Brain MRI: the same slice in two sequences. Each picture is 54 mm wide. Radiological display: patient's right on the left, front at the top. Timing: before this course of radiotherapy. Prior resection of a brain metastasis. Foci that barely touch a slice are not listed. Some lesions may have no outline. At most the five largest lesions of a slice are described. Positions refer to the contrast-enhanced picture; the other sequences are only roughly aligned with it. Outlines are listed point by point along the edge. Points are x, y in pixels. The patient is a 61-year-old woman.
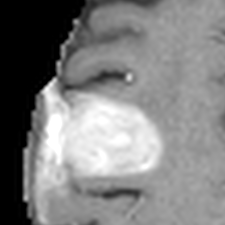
T1-weighted post-gadolinium image.
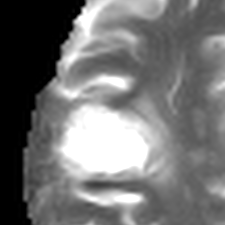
T2-weighted image.
{"lesion 1": "enhancing tissue at the site of surgery in the right frontoparietal region, 36 × 28 mm, edema 28 × 21 mm beside it; outline (91, 85) (161, 118) (171, 162) (121, 179) (70, 177) (36, 199) (42, 103) (57, 88)"}